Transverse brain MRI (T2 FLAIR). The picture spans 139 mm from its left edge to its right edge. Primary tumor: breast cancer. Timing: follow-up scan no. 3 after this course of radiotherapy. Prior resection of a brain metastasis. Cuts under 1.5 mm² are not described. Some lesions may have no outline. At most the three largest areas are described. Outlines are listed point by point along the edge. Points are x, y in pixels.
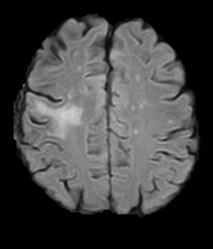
An area of bright signal 32 × 25 mm across, edema or treatment change, touches no outlined lesion on this slice. Extent of the bright signal: outline 38,101 55,110 60,107 69,107 71,105 79,107 83,111 80,121 81,125 79,127 68,125 66,128 67,139 65,141 60,140 56,136 49,136 47,132 57,125 56,119 49,115 43,115 40,113 36,109.